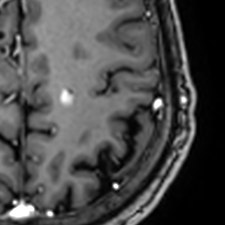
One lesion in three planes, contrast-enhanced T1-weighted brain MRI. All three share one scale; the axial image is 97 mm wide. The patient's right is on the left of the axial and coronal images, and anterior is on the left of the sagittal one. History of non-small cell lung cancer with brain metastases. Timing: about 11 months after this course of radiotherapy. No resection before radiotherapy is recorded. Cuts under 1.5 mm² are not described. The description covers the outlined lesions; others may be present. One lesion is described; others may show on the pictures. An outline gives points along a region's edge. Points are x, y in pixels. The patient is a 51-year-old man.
Axial: 9 × 7 mm, outline 65,87 74,96 74,104 71,108 62,108 59,103 57,93.
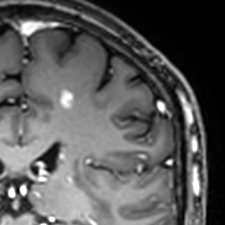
Coronal: 10 × 8 mm, outline 61,87 67,88 75,94 73,108 64,110 60,106 58,97.
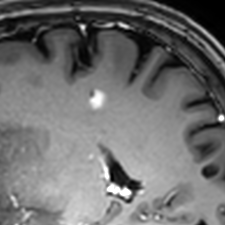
Sagittal: 11 × 9 mm, outline 96,87 100,87 108,93 108,101 105,107 94,111 87,102.
Findings: There is an enhancing metastasis in the left frontoparietal region. Overall size: 9 × 7 mm axially, 10 mm craniocaudally; volume 0.30 mL.